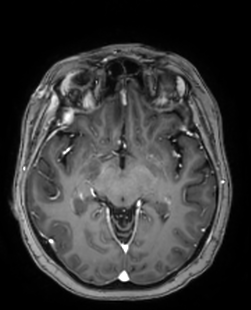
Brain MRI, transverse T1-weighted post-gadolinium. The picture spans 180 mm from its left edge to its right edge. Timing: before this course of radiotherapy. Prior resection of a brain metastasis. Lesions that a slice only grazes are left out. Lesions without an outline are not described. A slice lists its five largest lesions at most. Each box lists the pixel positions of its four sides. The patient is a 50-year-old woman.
A metastasis at the surface of the right frontal lobe measures 10 × 8 mm. Position: box left=63, top=114, right=75, bottom=125.